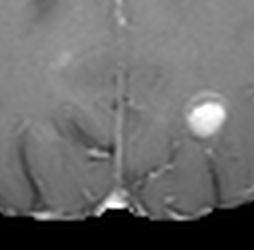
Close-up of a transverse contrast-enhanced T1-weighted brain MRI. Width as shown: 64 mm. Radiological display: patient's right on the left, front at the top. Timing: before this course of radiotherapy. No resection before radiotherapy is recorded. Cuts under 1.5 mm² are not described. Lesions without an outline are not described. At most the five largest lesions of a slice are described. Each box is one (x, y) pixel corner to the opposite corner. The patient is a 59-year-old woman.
- In the right parietal lobe there is a faint lesion, 4 mm. Position: box (58, 50) to (70, 66).
- A metastasis in the left parietal lobe measures 13 × 13 mm. Location in the picture: box (180, 89) to (229, 138).